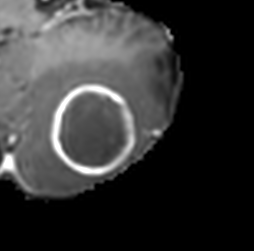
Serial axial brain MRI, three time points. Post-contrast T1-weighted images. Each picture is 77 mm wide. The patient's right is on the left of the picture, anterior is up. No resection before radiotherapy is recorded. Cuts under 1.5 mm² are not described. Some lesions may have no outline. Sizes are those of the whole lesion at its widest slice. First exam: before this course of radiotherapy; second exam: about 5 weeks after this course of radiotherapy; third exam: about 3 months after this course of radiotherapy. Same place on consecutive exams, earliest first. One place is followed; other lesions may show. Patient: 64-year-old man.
First exam: 29 × 27 mm, 8.4 mL.
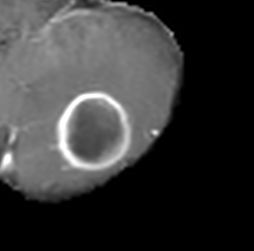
Second exam: 26 × 26 mm, 7.4 mL.
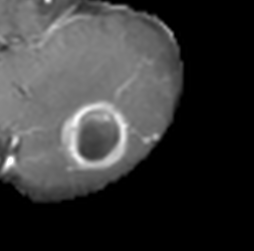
Third exam: 24 × 21 mm, 5.3 mL.
- The images follow a metastasis in the left cerebellar hemisphere.
- On the second exam, it measures 26 mm, previously 29 mm (volume 8.4 to 7.4 mL).
- On the third exam, it measures 24 mm against 26 mm before (volume 7.4 to 5.3 mL).